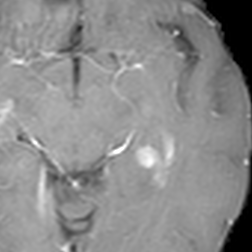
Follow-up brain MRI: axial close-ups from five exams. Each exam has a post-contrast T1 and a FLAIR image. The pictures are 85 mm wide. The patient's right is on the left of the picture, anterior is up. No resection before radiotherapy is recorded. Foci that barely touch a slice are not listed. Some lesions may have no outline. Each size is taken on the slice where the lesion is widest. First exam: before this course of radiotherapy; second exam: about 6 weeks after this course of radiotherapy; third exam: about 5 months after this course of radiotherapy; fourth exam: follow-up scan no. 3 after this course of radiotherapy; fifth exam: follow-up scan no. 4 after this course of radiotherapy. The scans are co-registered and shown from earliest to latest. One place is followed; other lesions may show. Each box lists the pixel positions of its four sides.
First exam: 10 × 9 mm, 0.57 mL, box left=135, top=144, right=159, bottom=168.
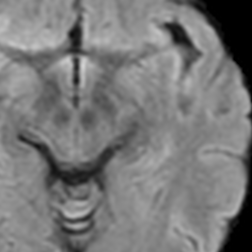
First exam, FLAIR: no edema outlined at this level.
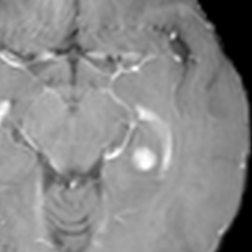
Second exam: 10 × 9 mm, 0.57 mL, box left=129, top=147, right=156, bottom=171.
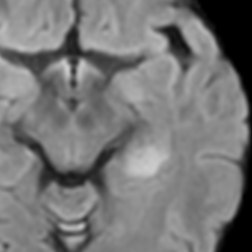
Second exam, FLAIR: edema 15 × 12 mm at this level, 0.77 mL in all.
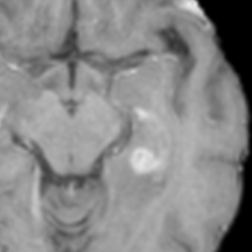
Third exam: 14 × 12 mm, 0.9 mL, box left=126, top=147, right=165, bottom=177.
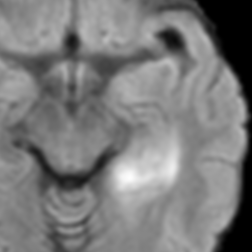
Third exam, FLAIR: edema 29 × 20 mm at this level, 4.8 mL in all.
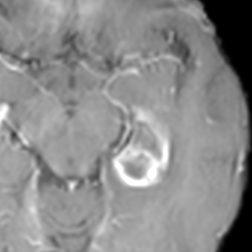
Fourth exam: 31 × 23 mm, 3.9 mL, box left=108, top=108, right=174, bottom=189.
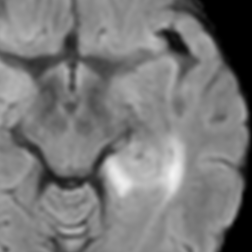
Fourth exam, FLAIR: edema 19 × 8 mm at this level, 5.9 mL in all.
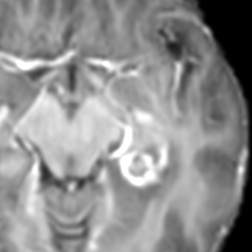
Fifth exam: 22 × 18 mm, 2.5 mL, box left=117, top=126, right=168, bottom=186.
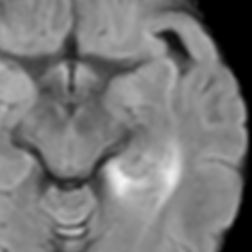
Fifth exam, FLAIR: edema 23 × 7 mm at this level, 4.1 mL in all.
Target: a lesion in the left cerebral hemisphere. On the second exam, it is about the same size (10 and 10 mm). On the third exam, it is larger: 14 mm, previously 10 mm (volume 0.57 to 0.9 mL). On the fourth exam, it has grown from 14 to 31 mm (volume 0.9 to 3.9 mL). On the fifth exam, it has shrunk from 31 to 22 mm (volume 3.9 to 2.5 mL). Over the same time the edema increased from 0.14 to 4.1 mL.